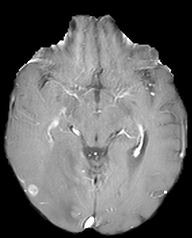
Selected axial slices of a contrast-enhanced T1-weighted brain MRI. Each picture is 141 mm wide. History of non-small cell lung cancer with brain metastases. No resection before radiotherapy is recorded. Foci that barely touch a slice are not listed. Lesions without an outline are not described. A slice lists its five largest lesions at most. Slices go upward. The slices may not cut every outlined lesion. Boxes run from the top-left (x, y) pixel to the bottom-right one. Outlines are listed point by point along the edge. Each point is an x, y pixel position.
Slice 1: Enhancing lesion in the right temporo-occipital region, 12 × 9 mm.
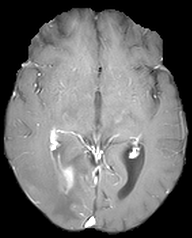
Slice 2: Enhancing mass in the right parieto-occipital region, 32 × 13 mm.
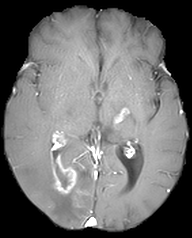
Slice 3: Metastasis in the right parieto-occipital region, 30 × 21 mm; enhancing lesion in the left deep gray matter, 13 × 9 mm.
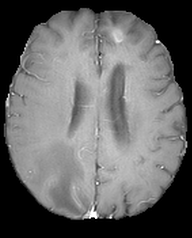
Slice 4: Metastasis in the left frontal lobe, 13 × 10 mm.
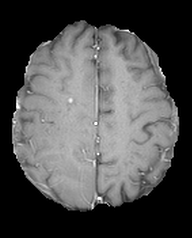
Slice 5: Poorly enhancing lesion in the right frontal lobe, 6 × 5 mm, outline 69,97 73,98 73,103 70,104 66,99.
{"metastases": "5, total 7.9 mL", "largest by volume": "32 × 13 mm in the right parieto-occipital region"}